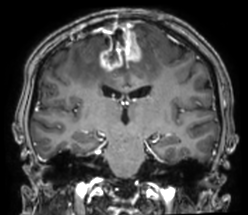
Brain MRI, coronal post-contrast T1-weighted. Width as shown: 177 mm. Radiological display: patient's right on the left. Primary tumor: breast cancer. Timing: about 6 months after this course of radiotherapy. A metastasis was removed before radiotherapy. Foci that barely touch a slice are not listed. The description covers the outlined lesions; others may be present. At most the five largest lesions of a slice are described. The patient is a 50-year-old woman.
{"lesion 1": "enhancing tissue at the site of surgery in the right frontoparietal region, 38 × 35 mm, non-enhancing center"}